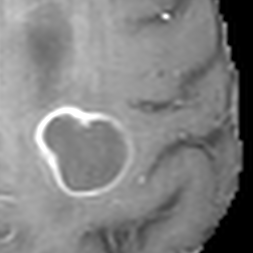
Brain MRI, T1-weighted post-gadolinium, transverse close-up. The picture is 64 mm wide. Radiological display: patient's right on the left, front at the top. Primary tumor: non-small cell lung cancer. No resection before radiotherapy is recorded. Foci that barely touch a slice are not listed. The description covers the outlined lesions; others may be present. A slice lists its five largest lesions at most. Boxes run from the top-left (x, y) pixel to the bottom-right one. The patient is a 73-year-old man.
{"lesion 1": "centrally necrotic metastasis in the left frontoparietal region, 27 × 24 mm, rim-enhancing; box (34, 101) to (137, 200)"}